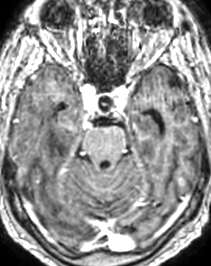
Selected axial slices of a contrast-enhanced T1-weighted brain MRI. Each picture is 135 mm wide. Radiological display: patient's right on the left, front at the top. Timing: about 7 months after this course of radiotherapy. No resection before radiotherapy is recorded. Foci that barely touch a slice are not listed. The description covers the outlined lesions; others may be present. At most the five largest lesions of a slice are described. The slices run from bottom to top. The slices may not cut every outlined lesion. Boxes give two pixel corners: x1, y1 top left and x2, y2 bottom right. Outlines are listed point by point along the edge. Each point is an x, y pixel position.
Slice 1: Enhancing lesion in the right cerebral hemisphere, 18 × 7 mm, (66, 240); enhancing lesion in the left temporal lobe, 9 × 7 mm, (181, 181).
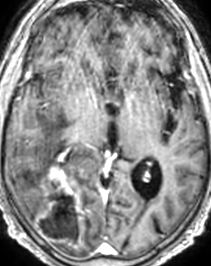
Slice 2: Ring-enhancing lesion in the right cerebral hemisphere, 58 × 38 mm, (62, 221).
Findings: Two metastases are outlined on this exam, with a total volume of 44 mL. The largest by volume, 58 × 38 mm, is in the right cerebral hemisphere.
Impression: Multiple brain metastases.